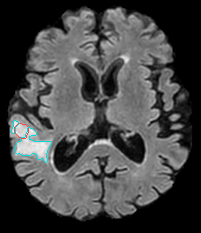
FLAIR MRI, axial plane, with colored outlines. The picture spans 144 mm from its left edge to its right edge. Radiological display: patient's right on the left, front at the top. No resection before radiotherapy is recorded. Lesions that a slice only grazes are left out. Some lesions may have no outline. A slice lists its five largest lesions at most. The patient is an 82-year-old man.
Red: tumor; cyan: FLAIR-bright signal (edema or treatment change).
There is a lesion in the right temporal lobe, measuring 11 × 10 mm. Surrounding edema measures 28 × 25 mm on this slice.